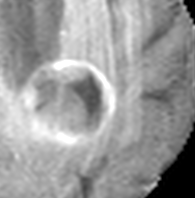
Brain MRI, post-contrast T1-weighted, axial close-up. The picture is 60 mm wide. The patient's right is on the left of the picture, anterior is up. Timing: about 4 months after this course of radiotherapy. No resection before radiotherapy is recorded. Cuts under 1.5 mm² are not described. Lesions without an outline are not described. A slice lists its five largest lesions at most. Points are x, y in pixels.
- In the left frontoparietal region there is a ring-enhancing lesion, 30 × 28 mm. It is partly non-enhancing, probably from necrosis. Position: (70, 102).